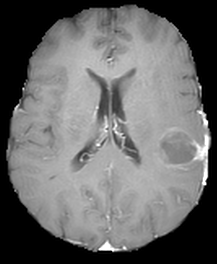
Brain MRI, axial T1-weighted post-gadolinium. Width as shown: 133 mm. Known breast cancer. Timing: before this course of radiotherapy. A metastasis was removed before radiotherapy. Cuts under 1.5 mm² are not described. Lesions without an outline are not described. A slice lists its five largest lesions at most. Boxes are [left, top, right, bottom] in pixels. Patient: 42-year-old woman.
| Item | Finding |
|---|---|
| Lesion 1 | outlined tissue at the operated site in the left cerebral hemisphere, 31 × 27 mm, non-enhancing center; box [154, 126, 204, 171] |